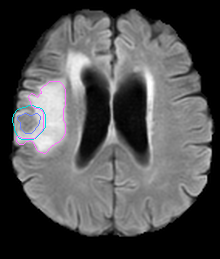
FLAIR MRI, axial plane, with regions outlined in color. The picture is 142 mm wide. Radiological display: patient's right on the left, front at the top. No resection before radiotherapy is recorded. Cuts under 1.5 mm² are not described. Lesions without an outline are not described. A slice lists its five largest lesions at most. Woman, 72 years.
Cyan: tumor; blue: necrotic core; magenta: FLAIR-bright signal (edema or treatment change).
In the right frontoparietal region there is a lesion, 24 × 21 mm. T2/FLAIR-bright signal around it, in keeping with edema, spans 48 × 33 mm.